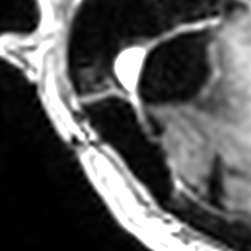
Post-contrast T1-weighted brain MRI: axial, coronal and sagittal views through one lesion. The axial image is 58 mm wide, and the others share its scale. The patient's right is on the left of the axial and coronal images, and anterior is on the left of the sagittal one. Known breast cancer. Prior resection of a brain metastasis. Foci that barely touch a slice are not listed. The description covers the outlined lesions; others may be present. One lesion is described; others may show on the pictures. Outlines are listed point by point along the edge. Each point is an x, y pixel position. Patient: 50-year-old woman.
Axial: 5 × 3 mm, faint, outline (161, 114) (168, 117) (172, 124) (172, 132) (167, 138) (157, 125).
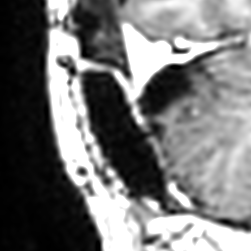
Coronal: 5 × 3 mm, faint, outline (173, 120) (177, 120) (178, 124) (170, 132) (162, 133) (156, 128) (157, 124) (168, 123).
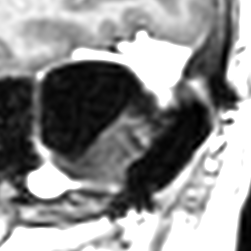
Sagittal: 5 × 3 mm, faint, outline (129, 123) (136, 125) (135, 132) (127, 133) (121, 137) (116, 136) (116, 129).
The images show outlined tissue at the site of surgery at the surface of the right cerebellar hemisphere. It measures 5 × 3 mm in the axial plane and 4 mm in total height, with a volume of 0.03 mL.